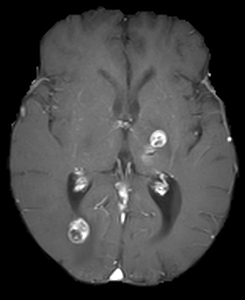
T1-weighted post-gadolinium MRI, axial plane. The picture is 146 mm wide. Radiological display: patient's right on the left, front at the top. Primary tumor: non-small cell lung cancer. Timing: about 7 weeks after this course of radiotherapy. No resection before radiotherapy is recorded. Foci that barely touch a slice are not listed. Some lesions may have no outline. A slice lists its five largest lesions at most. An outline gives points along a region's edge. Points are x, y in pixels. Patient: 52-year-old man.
Two lesions are outlined on this slice. There is an enhancing metastasis in the right parieto-occipital region, measuring 17 × 14 mm. Position: outline 80,216 88,222 90,233 84,244 73,244 68,240 68,227. There is an enhancing metastasis in the left deep gray matter, measuring 12 × 11 mm. In the picture: outline 155,130 161,130 166,133 167,144 164,147 151,146 150,135.